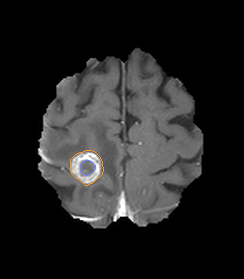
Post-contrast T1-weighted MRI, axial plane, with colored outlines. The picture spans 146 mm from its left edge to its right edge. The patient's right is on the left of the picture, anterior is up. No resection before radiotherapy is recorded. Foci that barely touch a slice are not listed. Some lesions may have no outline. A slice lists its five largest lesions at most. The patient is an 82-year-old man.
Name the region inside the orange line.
A metastasis in the right frontoparietal region measures 21 × 20 mm. Its center does not enhance, in keeping with necrosis.
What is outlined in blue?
The necrotic core, 9 × 8 mm.